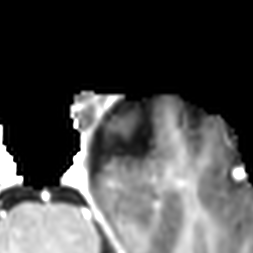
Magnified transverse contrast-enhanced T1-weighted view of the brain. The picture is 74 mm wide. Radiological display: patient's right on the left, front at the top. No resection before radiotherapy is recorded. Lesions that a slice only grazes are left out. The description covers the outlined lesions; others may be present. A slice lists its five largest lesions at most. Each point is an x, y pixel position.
- There is an enhancing metastasis in the left temporal lobe, measuring 4 mm. Location in the picture: (179, 183).